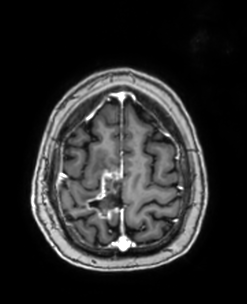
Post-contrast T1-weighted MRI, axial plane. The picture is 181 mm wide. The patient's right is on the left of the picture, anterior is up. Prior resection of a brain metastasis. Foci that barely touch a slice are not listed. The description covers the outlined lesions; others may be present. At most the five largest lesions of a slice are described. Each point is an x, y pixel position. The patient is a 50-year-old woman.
- Over the right frontoparietal region there is enhancing tissue at the site of surgery, 36 mm long and up to 5 mm thick. In the picture: (106, 174).